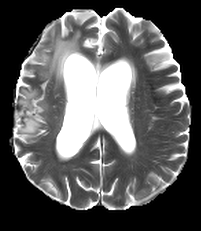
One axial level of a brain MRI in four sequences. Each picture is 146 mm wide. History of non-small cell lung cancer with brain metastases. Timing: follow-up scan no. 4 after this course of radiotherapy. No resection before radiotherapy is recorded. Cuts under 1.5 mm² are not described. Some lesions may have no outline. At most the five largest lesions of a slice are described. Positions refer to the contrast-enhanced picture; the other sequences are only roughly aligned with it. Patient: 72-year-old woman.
T2-weighted image.
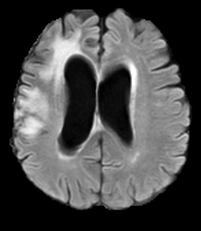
FLAIR image.
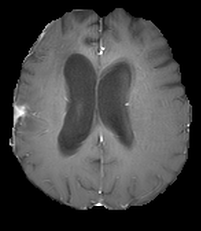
Contrast-enhanced T1-weighted image.
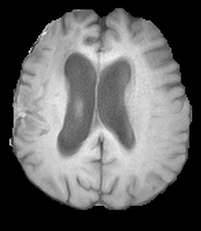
Pre-contrast T1-weighted image.
- In the right frontoparietal region there is an enhancing nodule, 12 × 10 mm. Surrounding edema measures 25 × 18 mm on this slice.